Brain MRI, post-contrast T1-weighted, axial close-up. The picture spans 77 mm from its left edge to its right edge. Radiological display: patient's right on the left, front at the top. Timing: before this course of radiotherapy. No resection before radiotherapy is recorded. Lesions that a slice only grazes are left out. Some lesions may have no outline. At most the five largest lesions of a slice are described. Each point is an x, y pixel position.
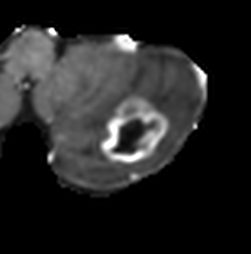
- There is an enhancing metastasis in the left cerebellar hemisphere, measuring 23 × 20 mm. A rim of enhancement surrounds a non-enhancing core. Position: (134, 131).